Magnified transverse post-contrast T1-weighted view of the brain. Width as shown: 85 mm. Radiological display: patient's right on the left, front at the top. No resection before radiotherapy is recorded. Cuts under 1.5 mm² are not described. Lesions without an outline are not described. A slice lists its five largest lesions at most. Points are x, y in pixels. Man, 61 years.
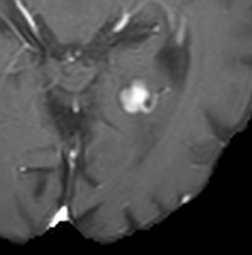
Findings: There is a metastatic lesion in the left cerebral hemisphere, measuring 14 × 13 mm. It is partly non-enhancing, probably from necrosis. In the picture: (136, 98).
Impression: Enhancing lesion in the left cerebral hemisphere.